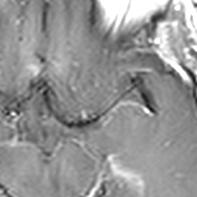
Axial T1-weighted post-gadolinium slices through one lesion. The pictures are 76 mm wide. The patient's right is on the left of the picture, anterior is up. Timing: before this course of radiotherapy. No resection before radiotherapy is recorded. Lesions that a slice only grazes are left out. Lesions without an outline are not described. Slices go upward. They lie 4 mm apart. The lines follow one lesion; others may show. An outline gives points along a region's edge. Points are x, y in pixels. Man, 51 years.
Slice 1: the lesion has no outline here.
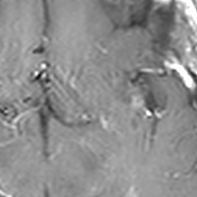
Slice 2: 6 × 6 mm, faint, outline 132,95 141,95 144,98 144,104 140,108 131,107 128,99.
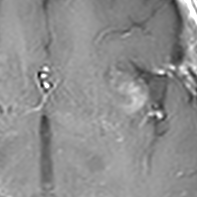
Slice 3: 20 × 12 mm, faint, outline 113,67 130,74 147,94 145,104 135,113 129,113 123,105 129,102 130,99 116,92 108,84 110,70.
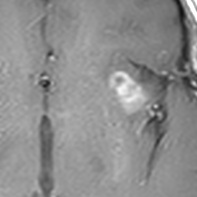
Slice 4: 18 × 12 mm, outline 115,71 128,72 148,94 145,104 135,113 125,112 107,87.
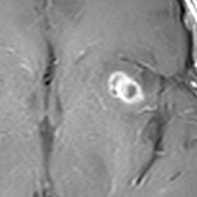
Slice 5: 18 × 11 mm, outline 113,71 124,71 133,77 141,85 146,100 132,108 127,108 111,97 108,92 108,75.
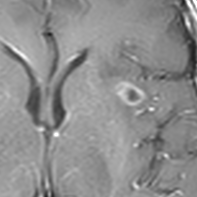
Slice 6: 14 × 10 mm, with a necrotic core, outline 116,77 127,78 142,88 146,97 138,105 124,105 113,92 113,80.
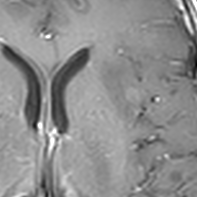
Slice 7: 7 × 6 mm, faint, outline 127,87 133,87 139,93 139,99 134,103 128,102 123,96 123,91.
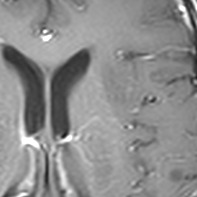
Slice 8: the lesion has no outline here.
Findings: The images show an enhancing lesion in the left subinsular region. Overall size: 20 × 12 mm axially, 26 mm craniocaudally; volume 2.5 mL. The non-enhancing core makes up 6% of its volume.